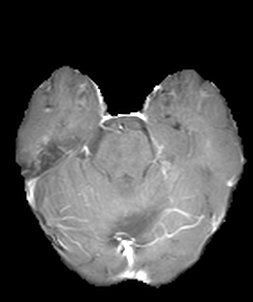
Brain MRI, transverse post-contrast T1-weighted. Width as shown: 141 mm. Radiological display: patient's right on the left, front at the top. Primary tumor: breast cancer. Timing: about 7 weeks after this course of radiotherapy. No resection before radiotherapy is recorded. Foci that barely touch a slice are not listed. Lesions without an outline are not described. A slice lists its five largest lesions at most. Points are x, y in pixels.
{"lesion 1": "faint lesion in the medial cerebellum, mostly on the left, 41 × 21 mm; (140, 219)"}